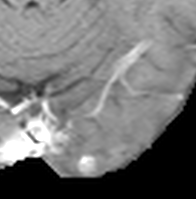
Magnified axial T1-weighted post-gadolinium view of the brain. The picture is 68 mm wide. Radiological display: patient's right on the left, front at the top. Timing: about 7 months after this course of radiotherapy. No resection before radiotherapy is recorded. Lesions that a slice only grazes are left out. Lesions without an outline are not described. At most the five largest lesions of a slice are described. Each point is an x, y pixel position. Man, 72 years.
{"lesion 1": "enhancing metastasis at the surface of the left occipital lobe, 8 × 7 mm; (86, 164)"}